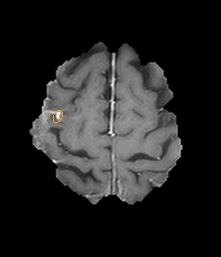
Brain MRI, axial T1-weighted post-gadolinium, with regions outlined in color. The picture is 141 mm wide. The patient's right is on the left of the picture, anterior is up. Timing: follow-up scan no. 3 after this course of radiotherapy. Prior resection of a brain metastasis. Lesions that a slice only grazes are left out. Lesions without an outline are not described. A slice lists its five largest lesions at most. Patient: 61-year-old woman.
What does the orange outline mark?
In the right frontal region there is enhancing tissue at the site of surgery, 8 × 5 mm.